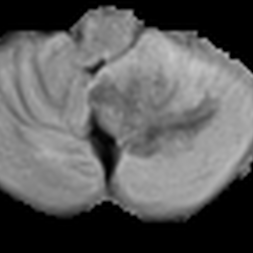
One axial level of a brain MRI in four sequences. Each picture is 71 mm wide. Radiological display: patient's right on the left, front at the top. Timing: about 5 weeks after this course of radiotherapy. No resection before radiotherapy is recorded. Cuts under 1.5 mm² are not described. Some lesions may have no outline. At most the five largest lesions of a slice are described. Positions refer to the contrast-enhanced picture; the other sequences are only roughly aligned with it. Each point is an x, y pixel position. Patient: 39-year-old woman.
T2 FLAIR image.
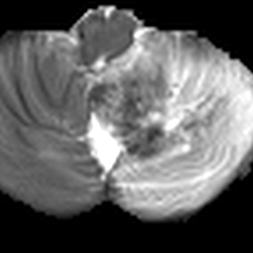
T2-weighted image.
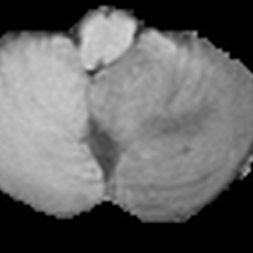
Unenhanced T1-weighted image.
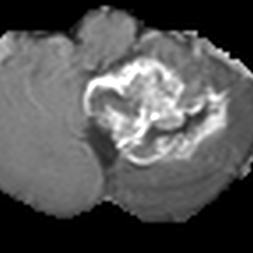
T1-weighted post-gadolinium image.
- In the left cerebellar hemisphere there is an enhancing mass, 43 × 31 mm. It is partly non-enhancing, probably from necrosis. Surrounding edema measures 52 × 42 mm on this slice. Location in the picture: (139, 102).